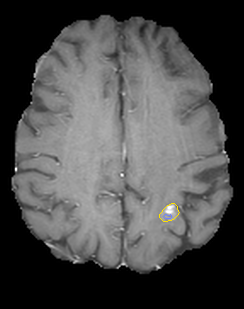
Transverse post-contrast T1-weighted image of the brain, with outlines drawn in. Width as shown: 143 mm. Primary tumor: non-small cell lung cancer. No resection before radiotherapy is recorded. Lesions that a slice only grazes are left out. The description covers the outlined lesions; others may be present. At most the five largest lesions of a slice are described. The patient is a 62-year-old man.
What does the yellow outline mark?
A metastatic lesion, 12 × 9 mm, lies in the left parietal lobe. A small part of it does not enhance.
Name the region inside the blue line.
The necrotic core, 4 mm.